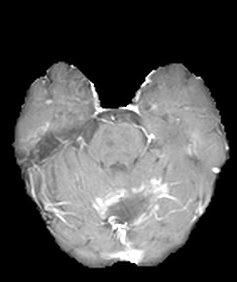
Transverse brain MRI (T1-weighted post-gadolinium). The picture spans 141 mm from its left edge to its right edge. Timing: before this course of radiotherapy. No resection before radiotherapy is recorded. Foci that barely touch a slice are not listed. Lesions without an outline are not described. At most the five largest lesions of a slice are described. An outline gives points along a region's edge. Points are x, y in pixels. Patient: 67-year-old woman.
Findings: In the cerebellum on both sides of the midline there is a faint lesion, 44 × 24 mm. Position: outline 156,177 162,188 156,205 140,223 114,221 92,209 92,204 109,191 120,187 132,189 138,187 144,179 151,180.
Impression: Faint lesion in the cerebellum on both sides of the midline.